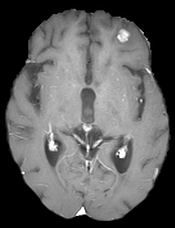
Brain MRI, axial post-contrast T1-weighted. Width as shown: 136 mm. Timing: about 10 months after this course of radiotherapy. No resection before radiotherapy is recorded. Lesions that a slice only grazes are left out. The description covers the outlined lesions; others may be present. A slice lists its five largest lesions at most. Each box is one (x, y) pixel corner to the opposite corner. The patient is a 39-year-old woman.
{"lesion 1": "enhancing lesion at the surface of the left frontal lobe, 9 × 8 mm; box (118, 31) to (129, 41)"}